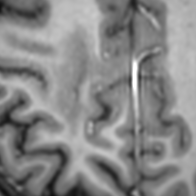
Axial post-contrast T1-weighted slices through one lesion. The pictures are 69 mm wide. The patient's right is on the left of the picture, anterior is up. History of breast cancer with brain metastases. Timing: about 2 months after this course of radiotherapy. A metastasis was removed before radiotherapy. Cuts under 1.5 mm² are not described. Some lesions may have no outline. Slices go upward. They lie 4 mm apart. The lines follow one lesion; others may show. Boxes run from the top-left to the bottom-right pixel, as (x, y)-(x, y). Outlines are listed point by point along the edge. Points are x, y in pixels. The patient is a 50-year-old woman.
Slice 1: the lesion has no outline here.
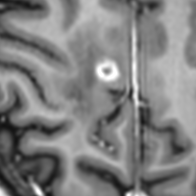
Slice 2: 14 × 9 mm, box (95, 47)-(121, 82).
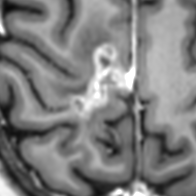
Slice 3: 31 × 21 mm, box (64, 41)-(133, 124).
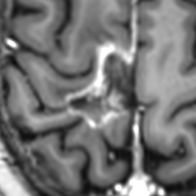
Slice 4: 33 × 22 mm, with a non-enhancing core, outline (119, 40) (132, 51) (132, 64) (113, 53) (104, 68) (104, 81) (108, 89) (115, 93) (119, 105) (126, 107) (127, 114) (102, 130) (92, 130) (82, 119) (67, 117) (68, 104) (64, 97) (68, 93) (81, 91) (94, 78) (97, 46) (104, 41) (116, 43).
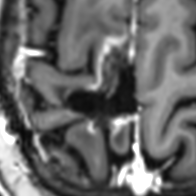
Slice 5: 37 mm from end to end in three parts, parts at box (87, 121)-(98, 135) and outline (108, 36) (126, 36) (127, 40) (121, 47) (110, 50) (110, 63) (104, 80) (97, 90) (91, 90) (90, 85) (98, 79) (98, 55) (105, 38) and box (112, 113)-(127, 135).
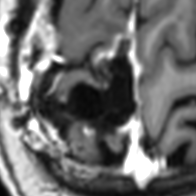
Slice 6: 39 mm from end to end in three parts, parts at box (81, 127)-(93, 135) and outline (121, 31) (128, 35) (128, 40) (116, 50) (111, 60) (94, 70) (92, 60) (96, 48) and box (118, 124)-(130, 133).
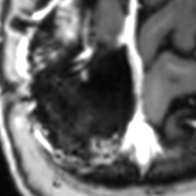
Slice 7: 4 mm, box (118, 33)-(124, 44).
There is enhancing tissue at the operated site over the right frontoparietal region. It extends over 39 mm in the axial plane and 23 mm in height; volume 3.8 mL.